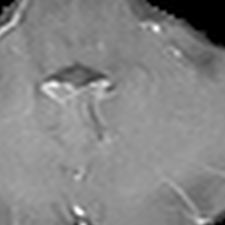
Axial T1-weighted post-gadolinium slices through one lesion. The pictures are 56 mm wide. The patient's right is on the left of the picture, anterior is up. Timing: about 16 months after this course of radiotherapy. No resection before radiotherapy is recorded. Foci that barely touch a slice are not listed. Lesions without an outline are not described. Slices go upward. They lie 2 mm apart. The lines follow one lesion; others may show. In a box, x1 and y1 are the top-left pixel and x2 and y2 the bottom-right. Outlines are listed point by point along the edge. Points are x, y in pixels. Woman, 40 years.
Slice 1: the lesion has no outline here.
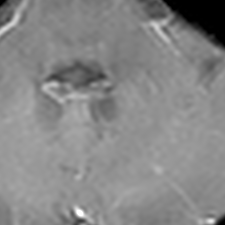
Slice 2: 2 mm, faint, box x1=156 y1=167 x2=163 y2=173.
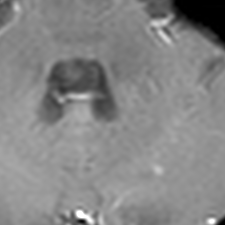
Slice 3: 4 mm, faint, box x1=150 y1=163 x2=163 y2=179.
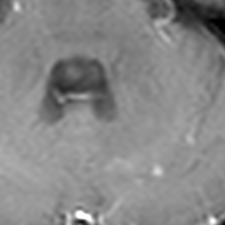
Slice 4: 15 × 7 mm, faint, outline 115,154 131,154 150,162 159,162 168,172 152,183 141,183 131,175 121,175 107,169 108,158.
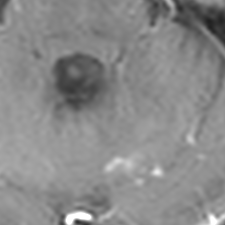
Slice 5: 15 × 7 mm, faint, outline 111,154 151,158 164,167 150,182 137,183 127,175 113,175 103,169 104,158.
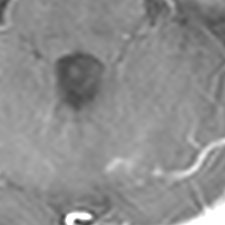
Slice 6: 14 × 7 mm, faint, outline 119,154 135,154 150,159 164,171 144,183 137,183 123,171 107,169 107,160.
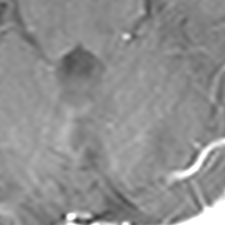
Slice 7: the lesion has no outline here.
Findings: The images show a metastatic lesion in the left cerebellar hemisphere. It measures 15 × 7 mm in the axial plane and 11 mm in total height, with a volume of 0.40 mL.